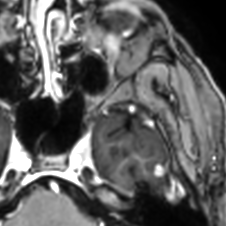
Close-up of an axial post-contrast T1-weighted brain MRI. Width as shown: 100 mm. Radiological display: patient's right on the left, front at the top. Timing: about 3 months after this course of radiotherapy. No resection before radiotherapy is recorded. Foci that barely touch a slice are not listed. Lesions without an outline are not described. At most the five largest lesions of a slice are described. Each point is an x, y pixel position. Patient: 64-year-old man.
An enhancing metastasis at the surface of the left temporal region measures 7 × 7 mm. Position: (159, 170).